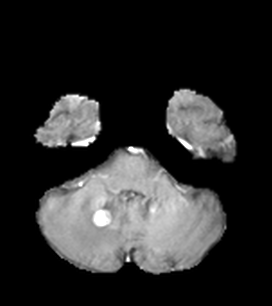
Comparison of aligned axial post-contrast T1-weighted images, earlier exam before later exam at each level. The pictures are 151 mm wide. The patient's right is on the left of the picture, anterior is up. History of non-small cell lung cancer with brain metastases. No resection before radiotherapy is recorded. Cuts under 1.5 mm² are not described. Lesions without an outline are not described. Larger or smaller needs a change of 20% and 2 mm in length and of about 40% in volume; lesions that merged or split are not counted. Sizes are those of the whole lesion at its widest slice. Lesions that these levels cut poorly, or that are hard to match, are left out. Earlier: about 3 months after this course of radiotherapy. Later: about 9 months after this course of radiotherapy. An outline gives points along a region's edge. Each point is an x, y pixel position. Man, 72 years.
Level 1, earlier: lesion in the right cerebellar hemisphere, 13 mm.
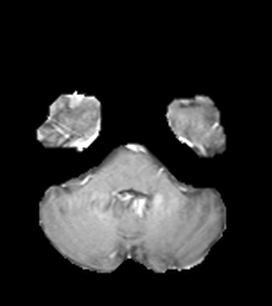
Level 1, later: the lesion in the right cerebellar hemisphere has no outline now; it measured 13 mm.
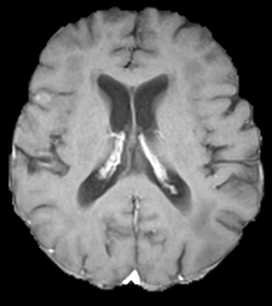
Level 2, earlier: lesion in the right frontal lobe, 10 mm, faint.
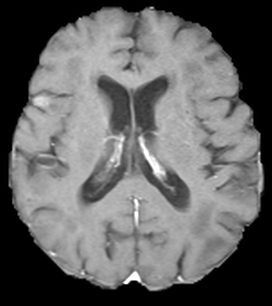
Level 2, later: the lesion in the right frontal lobe measures 11 mm against 10 mm before (volume 0.46 to 0.61 mL).
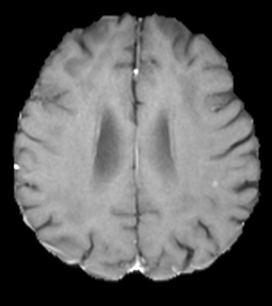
Level 3, earlier: lesion in the left frontoparietal region, 6 mm, faint, outline (215, 179) (218, 180) (219, 186) (217, 188) (213, 188) (210, 182).
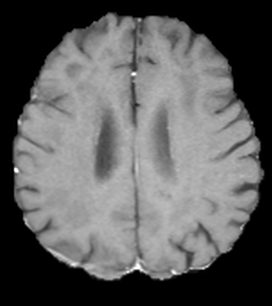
Level 3, later: the lesion in the left frontoparietal region is no longer outlined (previously 6 mm).
{"changes": "two no longer outlined"}